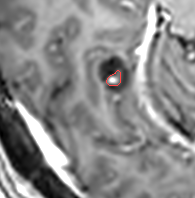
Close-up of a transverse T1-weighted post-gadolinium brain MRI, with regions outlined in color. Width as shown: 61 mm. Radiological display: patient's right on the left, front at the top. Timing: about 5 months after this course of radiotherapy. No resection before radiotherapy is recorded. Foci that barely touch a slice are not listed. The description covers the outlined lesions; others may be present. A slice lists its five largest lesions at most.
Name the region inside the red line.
An enhancing lesion near the tentorium on the right measures 5 × 4 mm.